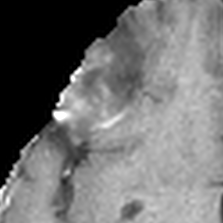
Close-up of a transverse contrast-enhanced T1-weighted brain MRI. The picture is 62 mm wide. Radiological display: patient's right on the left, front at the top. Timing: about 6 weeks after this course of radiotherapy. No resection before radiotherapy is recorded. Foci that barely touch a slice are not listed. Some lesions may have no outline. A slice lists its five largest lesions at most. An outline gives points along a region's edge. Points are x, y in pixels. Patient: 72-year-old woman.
{"lesion 1": "poorly enhancing lesion in the right frontal lobe, 35 × 19 mm; outline (123, 20) (134, 27) (141, 41) (150, 45) (149, 84) (132, 98) (124, 116) (112, 124) (97, 128) (57, 124) (63, 94) (84, 68) (89, 49)"}